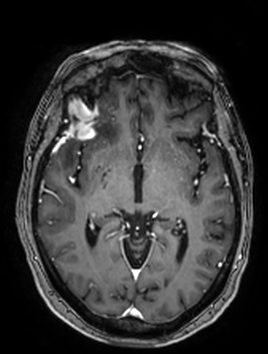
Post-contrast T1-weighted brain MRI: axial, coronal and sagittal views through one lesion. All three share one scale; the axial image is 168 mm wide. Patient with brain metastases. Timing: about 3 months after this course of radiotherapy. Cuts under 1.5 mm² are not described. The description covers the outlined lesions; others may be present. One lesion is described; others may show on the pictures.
Axial: 29 × 22 mm.
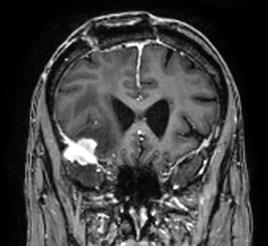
Coronal: 21 × 20 mm.
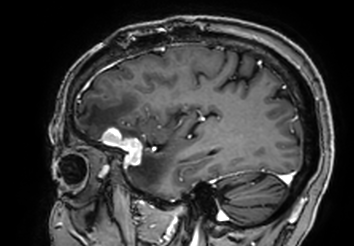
Sagittal: 31 × 18 mm.
Findings: The images show a metastasis in the right frontotemporal region. It measures 29 × 22 mm in the axial plane and 26 mm in total height, with a volume of 3.8 mL.